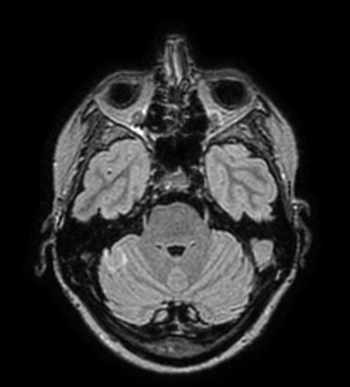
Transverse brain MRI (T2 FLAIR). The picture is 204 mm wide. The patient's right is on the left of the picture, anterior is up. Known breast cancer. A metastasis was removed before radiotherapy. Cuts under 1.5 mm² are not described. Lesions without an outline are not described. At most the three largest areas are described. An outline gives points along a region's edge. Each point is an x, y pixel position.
- Bright signal of 19 × 16 mm, edema or treatment change, lies around the site of surgery in the right cerebellar hemisphere. Extent of the bright signal: outline (117, 243) (127, 246) (130, 249) (132, 257) (129, 262) (129, 267) (126, 273) (112, 275) (108, 273) (103, 266) (103, 256) (104, 252) (108, 251) (108, 257) (106, 260) (107, 264) (112, 268) (116, 268) (122, 259) (121, 253) (119, 251) (112, 250) (113, 246).